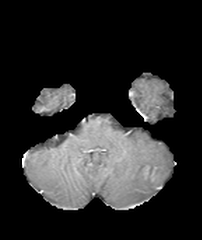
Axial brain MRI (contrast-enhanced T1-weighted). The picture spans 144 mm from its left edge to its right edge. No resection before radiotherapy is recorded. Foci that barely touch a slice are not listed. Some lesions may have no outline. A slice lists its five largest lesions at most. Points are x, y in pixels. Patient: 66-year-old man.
- In the left cerebellar hemisphere there is a poorly enhancing lesion, 11 × 8 mm. In the picture: (145, 171).